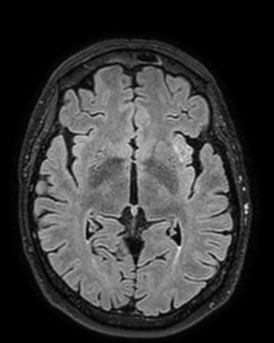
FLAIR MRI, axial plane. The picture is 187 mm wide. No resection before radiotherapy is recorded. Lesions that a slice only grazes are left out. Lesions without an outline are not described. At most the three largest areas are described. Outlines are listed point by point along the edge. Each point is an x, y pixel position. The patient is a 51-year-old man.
Edema of 17 × 11 mm surrounds an 8 × 6 mm lesion in the left subinsular region. Extent of the bright signal: outline (175, 140) (184, 140) (187, 143) (186, 147) (183, 146) (178, 151) (183, 156) (184, 154) (187, 154) (189, 150) (191, 151) (187, 162) (180, 162) (178, 156) (174, 152) (172, 144).